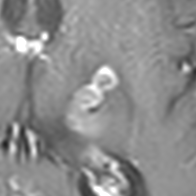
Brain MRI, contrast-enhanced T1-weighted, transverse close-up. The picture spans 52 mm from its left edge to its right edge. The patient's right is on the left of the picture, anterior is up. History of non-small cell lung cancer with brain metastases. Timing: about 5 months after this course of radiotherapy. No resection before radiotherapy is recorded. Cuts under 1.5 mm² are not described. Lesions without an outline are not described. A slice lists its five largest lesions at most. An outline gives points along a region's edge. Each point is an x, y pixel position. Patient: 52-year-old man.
- A metastatic lesion, 10 × 8 mm, lies in the left deep gray matter. In the picture: outline 102,65 111,66 120,76 119,89 107,98 82,88.